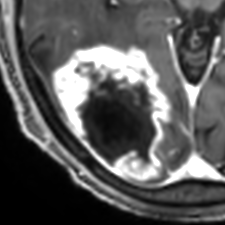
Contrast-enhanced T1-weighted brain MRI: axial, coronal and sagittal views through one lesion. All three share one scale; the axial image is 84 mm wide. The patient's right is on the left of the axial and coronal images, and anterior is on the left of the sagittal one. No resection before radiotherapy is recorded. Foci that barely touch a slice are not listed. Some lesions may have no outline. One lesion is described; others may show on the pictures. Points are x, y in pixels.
Axial: 58 × 40 mm, (112, 101).
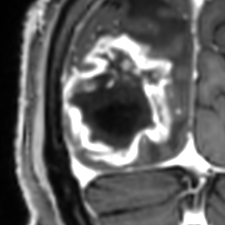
Coronal: 50 × 43 mm, (119, 101).
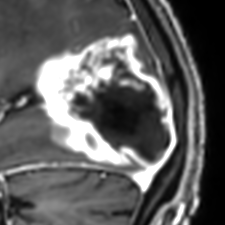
Sagittal: 60 × 50 mm, (101, 101).
- There is an enhancing mass in the right cerebral hemisphere.
- It measures 58 × 40 mm in the axial plane and 51 mm in total height, with a volume of 52 mL.
- The non-enhancing core makes up 28% of its volume.